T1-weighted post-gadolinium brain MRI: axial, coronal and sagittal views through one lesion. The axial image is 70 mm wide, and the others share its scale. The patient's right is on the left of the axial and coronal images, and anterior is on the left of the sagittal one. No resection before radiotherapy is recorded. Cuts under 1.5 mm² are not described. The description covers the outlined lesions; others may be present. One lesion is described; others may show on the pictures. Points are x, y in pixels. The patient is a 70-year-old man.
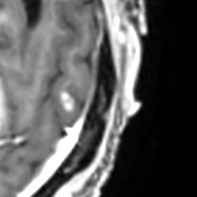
Axial: 8 × 7 mm, (67, 100).
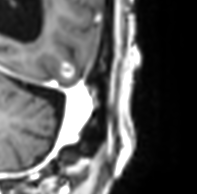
Coronal: 8 × 7 mm, (67, 69).
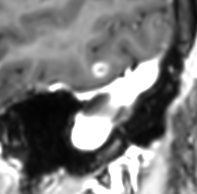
Sagittal: 8 × 7 mm, (101, 69).
- The images show a metastasis in the left temporal lobe.
- It measures 8 × 7 mm in the axial plane and 7 mm in total height, with a volume of 0.17 mL.